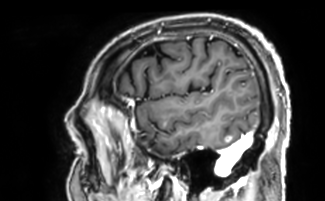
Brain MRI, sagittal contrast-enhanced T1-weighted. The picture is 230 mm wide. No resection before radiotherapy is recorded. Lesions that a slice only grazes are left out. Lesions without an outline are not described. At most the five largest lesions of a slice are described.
- A metastasis, 8 × 6 mm, lies in the left temporal lobe.